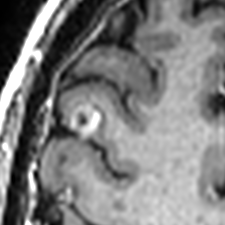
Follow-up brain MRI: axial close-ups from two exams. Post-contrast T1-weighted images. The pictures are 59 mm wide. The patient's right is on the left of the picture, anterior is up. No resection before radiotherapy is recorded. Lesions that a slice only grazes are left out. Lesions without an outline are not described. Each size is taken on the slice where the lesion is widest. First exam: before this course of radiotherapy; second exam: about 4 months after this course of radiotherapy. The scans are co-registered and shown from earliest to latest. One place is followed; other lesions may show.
First exam: 10 × 10 mm, 0.43 mL.
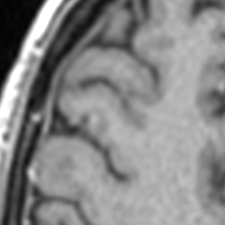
Second exam: 3 mm, 0.02 mL, faint.
Target: a metastasis in the right frontal lobe. On the second exam, it is smaller: 3 mm, previously 10 mm.